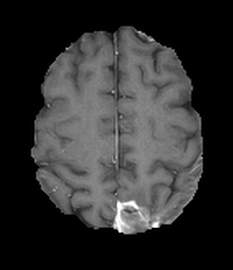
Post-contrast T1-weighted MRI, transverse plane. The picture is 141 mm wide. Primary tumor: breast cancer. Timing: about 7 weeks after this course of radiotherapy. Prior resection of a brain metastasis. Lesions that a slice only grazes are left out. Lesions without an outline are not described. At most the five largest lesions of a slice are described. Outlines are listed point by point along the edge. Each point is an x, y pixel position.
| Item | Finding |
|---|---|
| Lesion 1 | enhancing tissue at the operated site in the left parieto-occipital region, 28 × 22 mm, non-enhancing center; outline 120,197 123,200 135,199 152,214 157,215 153,226 144,233 123,234 117,231 112,223 115,221 114,201 |